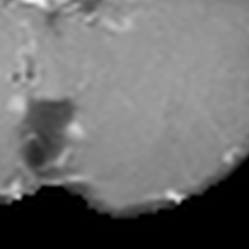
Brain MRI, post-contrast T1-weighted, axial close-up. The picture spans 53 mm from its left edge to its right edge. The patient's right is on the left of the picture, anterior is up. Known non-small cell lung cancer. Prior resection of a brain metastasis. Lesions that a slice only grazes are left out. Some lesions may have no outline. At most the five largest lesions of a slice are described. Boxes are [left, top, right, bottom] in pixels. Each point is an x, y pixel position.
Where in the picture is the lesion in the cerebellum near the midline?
Box [63, 120, 83, 139].
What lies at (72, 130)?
In the cerebellum near the midline there is an enhancing lesion, 4 mm.
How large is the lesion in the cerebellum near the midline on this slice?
About 4 mm.